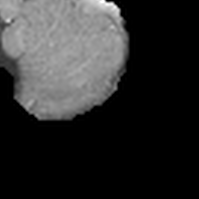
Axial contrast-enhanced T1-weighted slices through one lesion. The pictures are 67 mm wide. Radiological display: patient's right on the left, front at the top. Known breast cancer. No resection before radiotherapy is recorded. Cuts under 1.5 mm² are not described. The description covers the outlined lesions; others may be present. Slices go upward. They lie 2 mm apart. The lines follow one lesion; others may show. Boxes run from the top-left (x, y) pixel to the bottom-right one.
Slice 1: the lesion has no outline here.
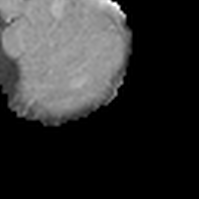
Slice 2: 6 × 4 mm, faint, box (70, 79) to (86, 88).
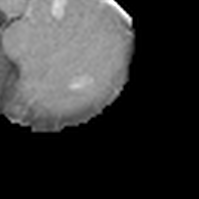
Slice 3: 9 × 5 mm, faint, box (67, 74) to (92, 91).
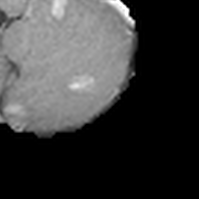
Slice 4: 9 × 7 mm, faint, box (70, 73) to (97, 91).
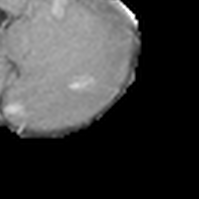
Slice 5: 9 × 7 mm, faint, box (70, 73) to (97, 94).
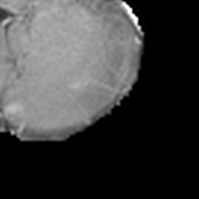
Slice 6: 3 mm, faint, box (73, 80) to (82, 88).
There is an enhancing metastasis in the left cerebellar hemisphere. It measures 9 × 7 mm in the axial plane and 9 mm in total height, with a volume of 0.28 mL.